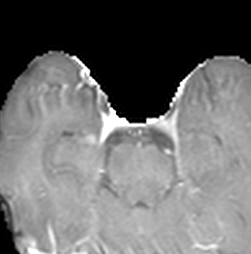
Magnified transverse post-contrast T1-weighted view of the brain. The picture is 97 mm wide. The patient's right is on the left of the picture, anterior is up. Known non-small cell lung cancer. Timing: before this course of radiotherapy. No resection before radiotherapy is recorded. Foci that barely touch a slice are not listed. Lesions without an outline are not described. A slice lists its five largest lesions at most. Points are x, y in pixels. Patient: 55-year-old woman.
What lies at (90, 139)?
An enhancing lesion in the right temporal lobe measures 4 mm.
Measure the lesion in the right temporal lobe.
About 4 mm.